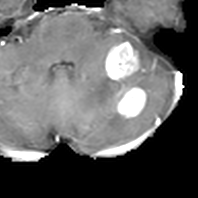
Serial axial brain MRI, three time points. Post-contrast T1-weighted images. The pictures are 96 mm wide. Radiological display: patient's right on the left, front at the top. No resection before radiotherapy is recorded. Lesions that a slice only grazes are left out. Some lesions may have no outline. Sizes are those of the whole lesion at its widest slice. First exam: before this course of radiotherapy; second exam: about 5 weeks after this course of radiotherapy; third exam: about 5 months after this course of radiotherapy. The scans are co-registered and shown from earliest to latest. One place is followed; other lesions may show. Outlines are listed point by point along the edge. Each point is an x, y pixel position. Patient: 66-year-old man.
First exam: 23 × 19 mm, 5.8 mL in two parts, parts at outline (124, 41) (139, 51) (139, 69) (123, 80) (110, 80) (103, 60) (112, 47) and outline (131, 88) (143, 88) (149, 96) (149, 104) (143, 114) (126, 119) (117, 113) (116, 104).
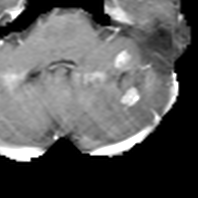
Second exam: 29 × 10 mm, 2.1 mL, parts at outline (123, 49) (129, 49) (133, 54) (129, 71) (121, 71) (114, 66) (114, 56) and outline (129, 88) (137, 88) (139, 100) (133, 106) (121, 106) (120, 100).
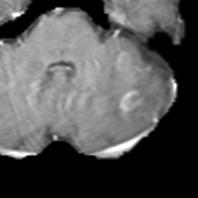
Third exam: 17 × 10 mm, 2.2 mL in two parts, parts at outline (129, 90) (137, 90) (143, 96) (143, 104) (135, 114) (125, 114) (121, 112) (118, 103) (121, 96) and outline (124, 51) (130, 54) (131, 64) (125, 71) (115, 71) (112, 66) (112, 56).
- Target: a lesion in the left cerebellar hemisphere.
- On the second exam, it has a volume of 2.1 mL, previously 5.8 mL.
- On the third exam, it has a volume of 2.2 mL, previously 2.1 mL.